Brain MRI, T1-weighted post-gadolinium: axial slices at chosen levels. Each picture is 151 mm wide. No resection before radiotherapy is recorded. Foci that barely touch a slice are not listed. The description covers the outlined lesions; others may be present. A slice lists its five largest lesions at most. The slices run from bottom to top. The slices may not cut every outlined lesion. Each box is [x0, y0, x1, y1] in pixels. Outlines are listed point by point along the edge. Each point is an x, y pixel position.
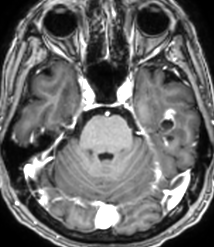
Slice 1: Metastatic lesion in the left temporal lobe, 20 × 15 mm, outline 166,107 173,107 177,111 175,117 177,128 171,133 163,133 158,127 158,119.
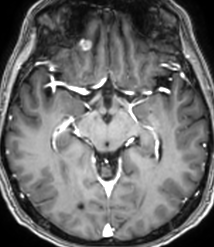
Slice 2: Enhancing lesion in the right frontal lobe, 12 × 10 mm, outline 81,38 90,39 93,42 93,48 88,52 80,49 77,45 78,40.
Two metastases are outlined on this exam, with a total volume of 2.1 mL. The largest by volume lies in the left temporal lobe and measures 20 × 15 mm.